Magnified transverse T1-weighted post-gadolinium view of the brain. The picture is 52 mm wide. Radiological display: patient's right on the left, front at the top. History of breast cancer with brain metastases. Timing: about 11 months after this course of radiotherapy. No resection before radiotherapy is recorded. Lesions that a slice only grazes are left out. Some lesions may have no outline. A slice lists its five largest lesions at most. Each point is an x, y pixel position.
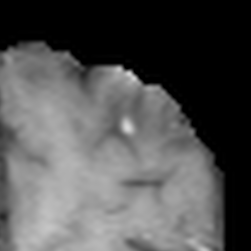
- A metastasis at the surface of the left frontal lobe measures 5 mm. Position: (128, 127).